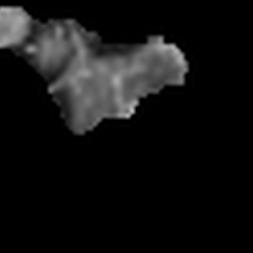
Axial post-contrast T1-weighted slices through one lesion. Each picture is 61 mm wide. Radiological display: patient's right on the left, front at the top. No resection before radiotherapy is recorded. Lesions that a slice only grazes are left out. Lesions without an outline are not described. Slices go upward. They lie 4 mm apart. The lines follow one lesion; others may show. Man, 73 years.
Slice 1: 2 mm.
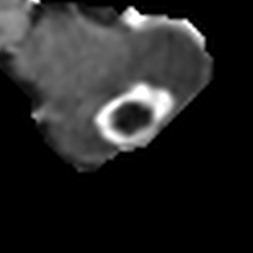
Slice 2: 20 × 15 mm, with a necrotic core.
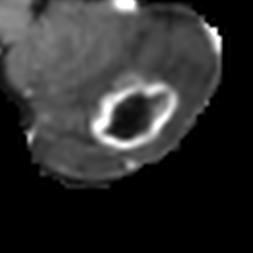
Slice 3: 24 × 18 mm, with a necrotic core.
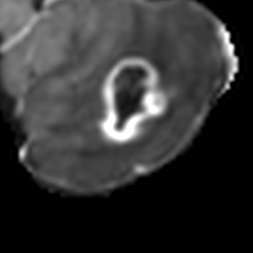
Slice 4: 22 × 17 mm, with a necrotic core.
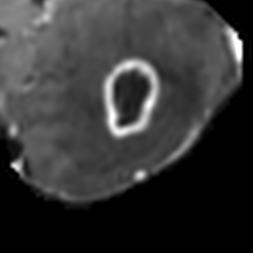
Slice 5: 21 × 15 mm, with a necrotic core.
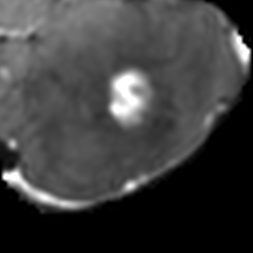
Slice 6: 15 × 12 mm.
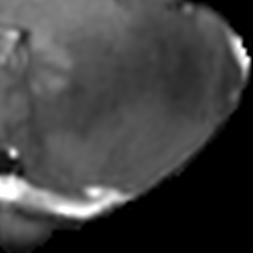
Slice 7: the lesion has no outline here.
There is an enhancing mass in the left cerebellar hemisphere. It measures 24 × 18 mm in the axial plane and 23 mm in total height, with a volume of 4.5 mL. The non-enhancing core makes up 29% of its volume.